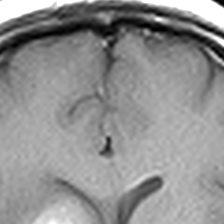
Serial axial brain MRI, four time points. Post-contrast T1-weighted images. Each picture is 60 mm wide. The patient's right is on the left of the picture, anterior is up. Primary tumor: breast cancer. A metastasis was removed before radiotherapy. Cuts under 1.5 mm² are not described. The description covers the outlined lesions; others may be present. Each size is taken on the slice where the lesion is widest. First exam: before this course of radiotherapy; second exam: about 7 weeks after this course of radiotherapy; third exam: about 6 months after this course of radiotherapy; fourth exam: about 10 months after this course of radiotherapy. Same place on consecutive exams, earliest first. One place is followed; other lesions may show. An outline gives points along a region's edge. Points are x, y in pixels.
First exam: no lesion outlined at this place.
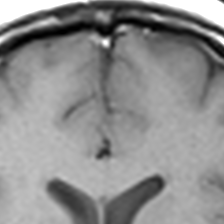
Second exam: no lesion outlined at this place.
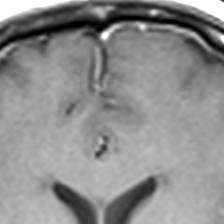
Third exam: no lesion outlined at this place.
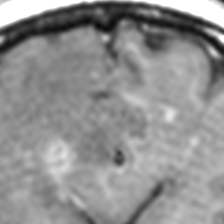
Fourth exam: 6 × 4 mm, 0.04 mL, outline 167,103 178,111 170,125 161,119 161,109.
- Target: a lesion in the left frontal lobe.
- On the second exam, it has no outline yet.
- On the third exam, it has no outline yet.
- On the fourth exam, it was not there before and measures 6 mm.